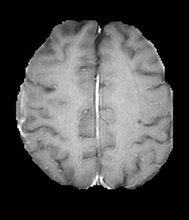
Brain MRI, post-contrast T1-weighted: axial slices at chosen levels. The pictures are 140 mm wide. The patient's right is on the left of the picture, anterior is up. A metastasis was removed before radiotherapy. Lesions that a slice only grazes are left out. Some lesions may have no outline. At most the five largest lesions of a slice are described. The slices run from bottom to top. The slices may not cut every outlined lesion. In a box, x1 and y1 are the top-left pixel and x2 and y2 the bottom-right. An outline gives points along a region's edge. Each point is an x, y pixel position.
Slice 1: Outlined tissue at the site of surgery over the right frontoparietal region, 22 × 7 mm, (22, 95).
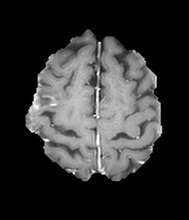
Slice 2: Enhancing tissue at the site of surgery in the right frontoparietal region, 19 × 13 mm.
Outlined tissue at the operated site in the right frontoparietal region measures 21 × 13 mm.